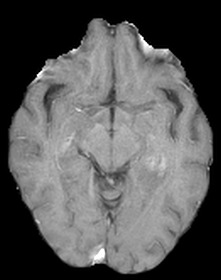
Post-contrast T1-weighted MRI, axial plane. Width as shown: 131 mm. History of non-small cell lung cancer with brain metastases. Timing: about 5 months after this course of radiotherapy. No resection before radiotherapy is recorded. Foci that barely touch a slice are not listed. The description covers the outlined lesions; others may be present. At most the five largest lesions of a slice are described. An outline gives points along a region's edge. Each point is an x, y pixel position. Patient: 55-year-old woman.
Findings: There is a faint lesion in the left cerebral hemisphere, measuring 14 × 12 mm. Position: outline 155,154 164,154 166,158 166,168 163,171 152,172 145,166 144,160.
Impression: Faint lesion in the left cerebral hemisphere.